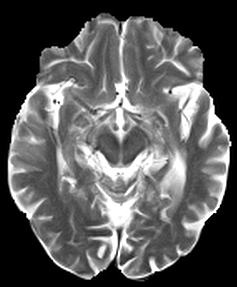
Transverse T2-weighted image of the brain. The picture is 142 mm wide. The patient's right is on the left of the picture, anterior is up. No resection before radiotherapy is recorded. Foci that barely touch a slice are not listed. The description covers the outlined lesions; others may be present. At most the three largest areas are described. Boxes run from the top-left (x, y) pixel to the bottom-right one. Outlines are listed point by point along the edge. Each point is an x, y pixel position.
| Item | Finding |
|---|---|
| Edema 1 | 18 × 8 mm in the left temporo-occipital region; outline 165,164 169,166 160,179 156,189 150,188 147,182 149,175 153,175 |
| Edema 2 | 21 × 5 mm; box (179, 167) to (190, 201) |
| Edema 3 | 8 × 5 mm in the left temporo-occipital region; box (147, 205) to (161, 212) |